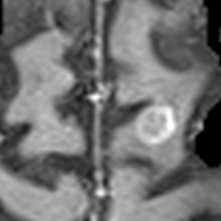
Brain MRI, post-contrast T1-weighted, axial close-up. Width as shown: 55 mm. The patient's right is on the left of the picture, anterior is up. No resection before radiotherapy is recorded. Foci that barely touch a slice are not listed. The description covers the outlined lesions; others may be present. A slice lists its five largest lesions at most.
{"lesion 1": "metastatic lesion in the left frontal lobe, 12 × 11 mm, necrotic center"}